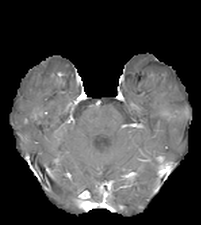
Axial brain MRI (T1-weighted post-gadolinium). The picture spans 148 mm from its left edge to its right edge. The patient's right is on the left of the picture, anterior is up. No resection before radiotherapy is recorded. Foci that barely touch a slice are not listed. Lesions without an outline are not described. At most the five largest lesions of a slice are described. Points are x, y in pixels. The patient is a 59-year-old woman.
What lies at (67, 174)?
There is a metastasis near the tentorium on the right, measuring 7 × 4 mm.
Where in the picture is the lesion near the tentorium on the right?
(67, 174).
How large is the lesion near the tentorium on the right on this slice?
About 7 × 4 mm.